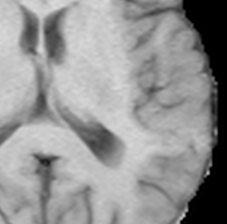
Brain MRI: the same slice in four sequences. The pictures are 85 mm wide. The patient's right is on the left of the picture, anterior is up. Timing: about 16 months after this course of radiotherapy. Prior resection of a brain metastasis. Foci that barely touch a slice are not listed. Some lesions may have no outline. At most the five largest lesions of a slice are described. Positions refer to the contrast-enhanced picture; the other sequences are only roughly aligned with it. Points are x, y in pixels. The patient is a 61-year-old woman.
Pre-contrast T1-weighted image.
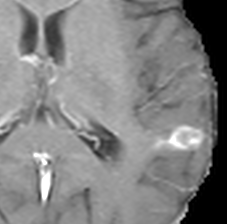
T1-weighted post-gadolinium image.
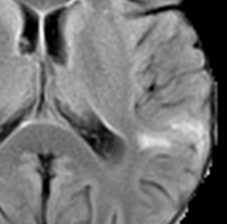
FLAIR image.
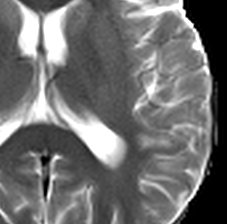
T2-weighted image.
Findings: Enhancing tissue at the operated site, 21 × 12 mm, lies in the left temporoparietal region. Edema of 6 × 5 mm is outlined next to it on this slice. Position: (195, 135).
Impression: Enhancing tissue at the site of surgery in the left temporoparietal region.